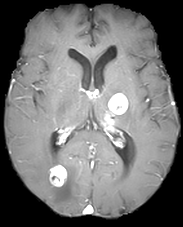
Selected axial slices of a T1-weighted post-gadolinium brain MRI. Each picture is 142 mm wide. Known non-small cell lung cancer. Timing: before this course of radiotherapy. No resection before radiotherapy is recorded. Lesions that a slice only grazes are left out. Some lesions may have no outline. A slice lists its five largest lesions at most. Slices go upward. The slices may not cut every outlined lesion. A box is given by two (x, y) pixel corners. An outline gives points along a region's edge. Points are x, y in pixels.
Slice 1: Enhancing lesion in the right parieto-occipital region, 18 × 17 mm, box (48, 165)-(68, 187); enhancing lesion in the left deep gray matter, 19 × 18 mm, box (107, 93)-(131, 116).
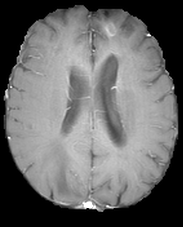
Slice 2: Metastasis in the left frontal lobe, 13 × 8 mm, box (104, 22)-(117, 37).
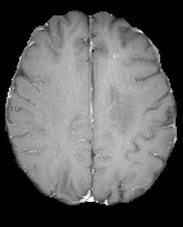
Slice 3: Faint lesion in the left frontal lobe, 6 × 5 mm, box (112, 53)-(119, 59).
Findings: Four metastases are outlined on this exam, with a total volume of 7.6 mL. The largest by volume, 19 × 18 mm, is in the left deep gray matter.
Impression: Multiple brain metastases.